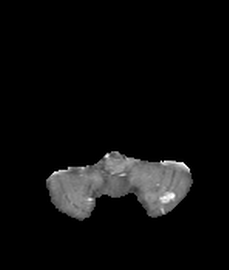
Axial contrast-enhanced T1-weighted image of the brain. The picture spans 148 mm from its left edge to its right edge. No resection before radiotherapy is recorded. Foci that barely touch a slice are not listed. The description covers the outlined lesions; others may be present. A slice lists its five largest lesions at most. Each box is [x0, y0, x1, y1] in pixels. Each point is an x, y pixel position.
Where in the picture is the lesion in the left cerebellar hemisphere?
Box [159, 191, 175, 204].
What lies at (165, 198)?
An enhancing metastasis, 11 × 8 mm, lies in the left cerebellar hemisphere.
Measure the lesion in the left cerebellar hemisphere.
About 11 × 8 mm.